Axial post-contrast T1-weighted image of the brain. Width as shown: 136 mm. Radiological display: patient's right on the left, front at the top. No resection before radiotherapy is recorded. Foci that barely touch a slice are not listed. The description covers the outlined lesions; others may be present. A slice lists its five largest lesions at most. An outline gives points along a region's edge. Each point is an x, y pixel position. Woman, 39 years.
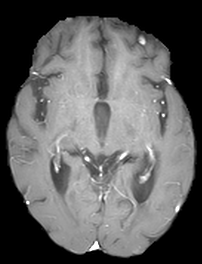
A metastasis, 8 × 6 mm, lies at the surface of the left frontal lobe. In the picture: outline 140,35 143,35 147,39 147,43 144,46 138,42 138,38.